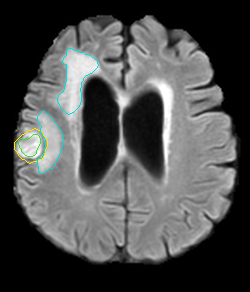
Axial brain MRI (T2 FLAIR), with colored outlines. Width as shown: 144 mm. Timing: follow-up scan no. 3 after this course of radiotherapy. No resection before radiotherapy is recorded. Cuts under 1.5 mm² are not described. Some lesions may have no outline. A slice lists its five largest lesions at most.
Yellow: tumor; green: necrotic core; cyan: edema.
A lesion in the right frontoparietal region measures 20 × 19 mm. Edema of 35 × 15 mm is outlined next to it on this slice.